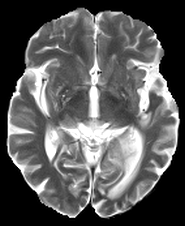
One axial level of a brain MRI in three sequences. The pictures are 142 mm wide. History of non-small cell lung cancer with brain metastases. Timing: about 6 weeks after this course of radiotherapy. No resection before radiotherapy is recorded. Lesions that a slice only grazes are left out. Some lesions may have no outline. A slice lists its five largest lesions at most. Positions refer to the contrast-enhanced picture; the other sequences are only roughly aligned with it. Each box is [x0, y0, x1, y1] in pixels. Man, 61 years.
T2-weighted image.
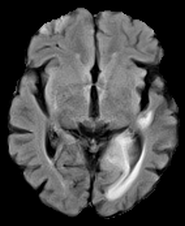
FLAIR image.
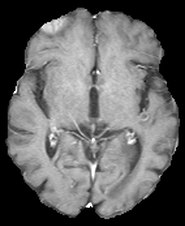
Contrast-enhanced T1-weighted image.
In the left temporo-insular region there is a faint lesion, 9 × 7 mm. Bright T2/FLAIR signal (edema or treatment change) of 15 × 9 mm surrounds it. Location in the picture: box [139, 112, 150, 121].